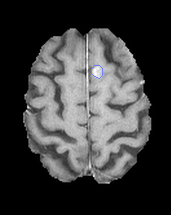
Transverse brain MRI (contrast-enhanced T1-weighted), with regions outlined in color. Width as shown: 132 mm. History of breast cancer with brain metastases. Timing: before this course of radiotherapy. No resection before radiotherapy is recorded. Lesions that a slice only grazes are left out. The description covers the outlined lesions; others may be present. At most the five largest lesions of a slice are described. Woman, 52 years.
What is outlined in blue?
An enhancing metastasis in the left frontal lobe measures 10 × 9 mm.